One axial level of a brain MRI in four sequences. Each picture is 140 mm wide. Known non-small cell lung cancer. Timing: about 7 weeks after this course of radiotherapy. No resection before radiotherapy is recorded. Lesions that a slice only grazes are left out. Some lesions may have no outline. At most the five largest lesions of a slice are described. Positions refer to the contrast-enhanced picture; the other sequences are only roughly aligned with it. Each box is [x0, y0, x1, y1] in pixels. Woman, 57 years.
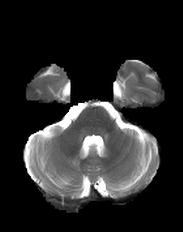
T2-weighted image.
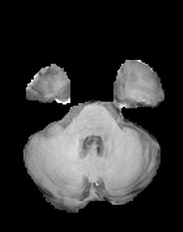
Unenhanced T1-weighted image.
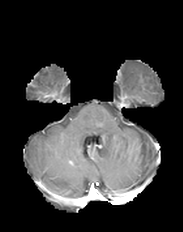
T1-weighted post-gadolinium image.
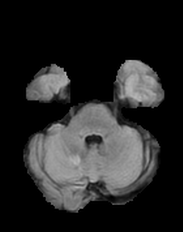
FLAIR image.
{"lesion 1": "metastasis in the right cerebellar hemisphere, 6 × 4 mm, edema 10 × 8 mm; box [68, 160, 74, 166]"}